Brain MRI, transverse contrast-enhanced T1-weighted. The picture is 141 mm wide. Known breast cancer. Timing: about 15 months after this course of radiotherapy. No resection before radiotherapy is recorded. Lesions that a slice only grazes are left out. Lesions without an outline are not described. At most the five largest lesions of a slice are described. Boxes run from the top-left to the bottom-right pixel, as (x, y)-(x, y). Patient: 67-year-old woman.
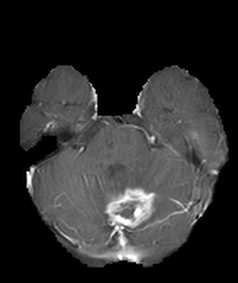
- On both sides of the midline there is an enhancing mass, 33 × 24 mm. Its center does not enhance, in keeping with necrosis. In the picture: box (105, 188)-(156, 230).